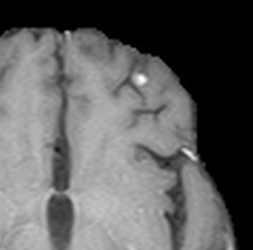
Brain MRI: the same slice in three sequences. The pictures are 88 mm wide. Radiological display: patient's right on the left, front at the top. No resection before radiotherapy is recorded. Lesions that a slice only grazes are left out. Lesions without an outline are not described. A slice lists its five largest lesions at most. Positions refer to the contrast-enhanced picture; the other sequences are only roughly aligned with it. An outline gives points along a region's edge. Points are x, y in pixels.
Post-contrast T1-weighted image.
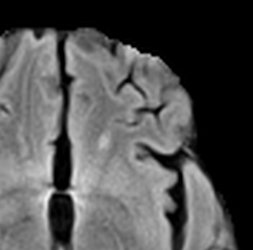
T2 FLAIR image.
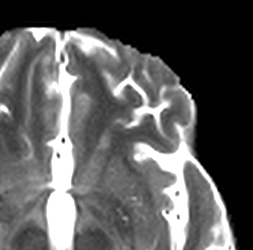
T2-weighted image.
There is an enhancing lesion at the surface of the left frontal lobe, measuring 6 × 5 mm. There is no edema around it at this level. In the picture: outline (137, 72) (149, 77) (146, 87) (138, 88) (132, 83) (132, 76).